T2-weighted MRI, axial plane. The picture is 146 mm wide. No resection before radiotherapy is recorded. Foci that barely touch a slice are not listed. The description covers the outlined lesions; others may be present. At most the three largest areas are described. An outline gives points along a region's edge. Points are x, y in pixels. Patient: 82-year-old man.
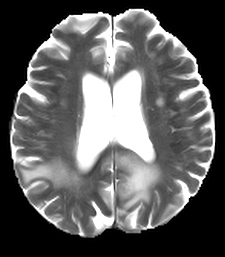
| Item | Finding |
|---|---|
| Edema 1 | 33 × 21 mm in the left parietal lobe; outline 140,160 152,163 157,169 157,176 147,189 149,200 139,201 135,207 126,207 126,201 133,196 136,191 135,184 131,180 127,180 126,175 129,175 138,167 |
| Edema 2 | 20 × 15 mm; outline 49,161 55,162 60,170 60,185 57,187 52,187 52,183 41,176 38,178 32,177 32,170 35,167 41,164 47,164 |